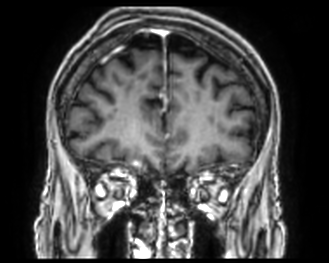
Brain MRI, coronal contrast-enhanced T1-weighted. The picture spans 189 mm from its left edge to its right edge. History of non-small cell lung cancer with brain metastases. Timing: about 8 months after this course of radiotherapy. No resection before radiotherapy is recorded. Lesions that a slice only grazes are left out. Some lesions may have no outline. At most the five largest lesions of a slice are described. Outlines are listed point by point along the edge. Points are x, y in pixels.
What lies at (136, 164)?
There is a metastasis in the right frontal lobe, measuring 7 × 7 mm.
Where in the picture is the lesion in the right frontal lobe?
Outline (135, 158) (143, 163) (142, 171) (131, 168).